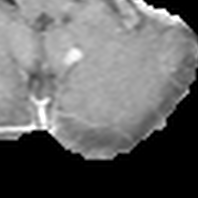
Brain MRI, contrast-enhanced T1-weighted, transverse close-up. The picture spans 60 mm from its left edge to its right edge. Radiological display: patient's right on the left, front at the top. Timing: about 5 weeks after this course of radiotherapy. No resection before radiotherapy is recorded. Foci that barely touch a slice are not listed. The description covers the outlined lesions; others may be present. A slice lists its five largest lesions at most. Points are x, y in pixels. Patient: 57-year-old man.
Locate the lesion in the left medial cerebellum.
(72, 55).
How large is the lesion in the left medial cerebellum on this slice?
About 7 × 5 mm.
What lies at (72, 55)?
In the left medial cerebellum there is a metastasis, 7 × 5 mm.